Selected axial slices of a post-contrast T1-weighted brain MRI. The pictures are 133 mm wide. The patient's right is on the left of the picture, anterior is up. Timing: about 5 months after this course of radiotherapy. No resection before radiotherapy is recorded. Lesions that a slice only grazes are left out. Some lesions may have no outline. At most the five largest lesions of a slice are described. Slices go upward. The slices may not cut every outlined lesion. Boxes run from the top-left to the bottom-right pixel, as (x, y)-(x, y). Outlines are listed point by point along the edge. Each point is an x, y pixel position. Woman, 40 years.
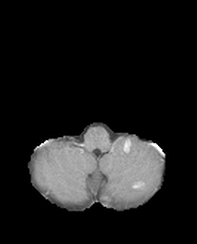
Slice 1: Metastatic lesion in the left cerebellar hemisphere, 10 × 5 mm; faint lesion in the left cerebellar hemisphere, 9 × 6 mm, (138, 184).
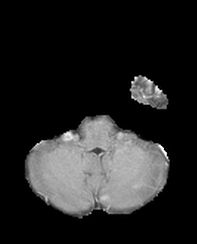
Slice 2: Enhancing metastasis at the surface of the right cerebellar hemisphere, 9 × 8 mm; poorly enhancing lesion in the cerebellum near the midline, 8 × 4 mm, (104, 197); lesion in the left cerebellar hemisphere, 4 mm, (126, 144); faint lesion in the left cerebellar hemisphere, 4 mm, (137, 185).
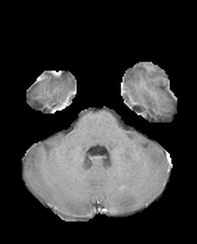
Slice 3: Lesion in the left cerebellar hemisphere, 7 × 5 mm, (121, 187).
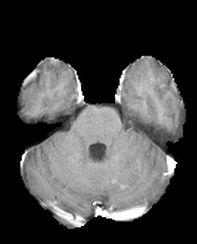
Slice 4: Poorly enhancing lesion in the left medial cerebellum, 5 mm, (114, 179); lesion in the left cerebellar hemisphere, 4 mm, (122, 186).
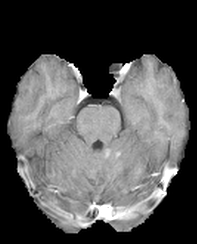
Slice 5: Poorly enhancing lesion in the left posterior fossa, 7 × 4 mm, (107, 151); poorly enhancing lesion in the left cerebellar hemisphere, 6 × 4 mm, (117, 153).
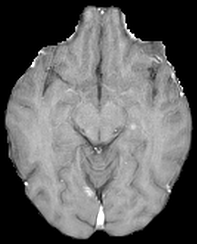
Slice 6: Enhancing metastasis near the tentorium on the right, 9 × 5 mm; poorly enhancing lesion in the left cerebral hemisphere, 6 × 4 mm, (132, 127).
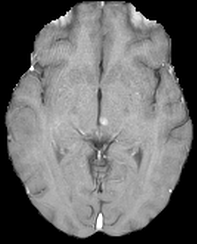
Slice 7: Metastasis near the midline, 8 × 6 mm.
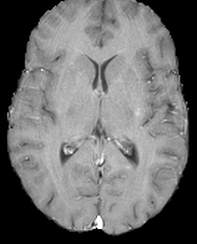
Slice 8: Faint lesion in the left deep gray matter, 6 × 5 mm, (139, 110).
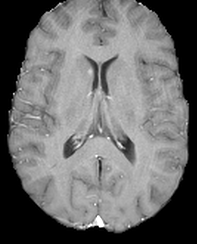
Slice 9: Lesion in the right cerebral hemisphere, 6 × 4 mm, (89, 72).
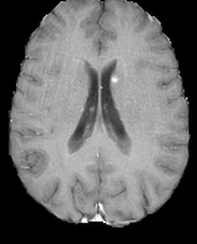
Slice 10: Enhancing metastasis in the left cerebral hemisphere, 6 × 5 mm.
{"metastases": "14, total 2.2 mL", "largest by volume": "10 × 5 mm in the left cerebellar hemisphere"}